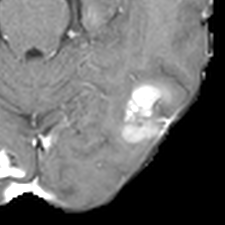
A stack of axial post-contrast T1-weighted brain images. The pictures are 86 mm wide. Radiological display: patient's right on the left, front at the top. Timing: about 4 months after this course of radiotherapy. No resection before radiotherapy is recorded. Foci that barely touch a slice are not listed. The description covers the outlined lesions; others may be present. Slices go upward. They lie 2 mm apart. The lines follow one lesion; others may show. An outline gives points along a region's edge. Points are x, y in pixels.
Slice 1: the lesion has no outline here.
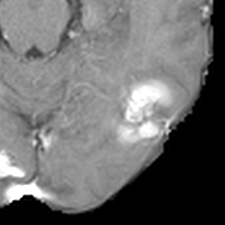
Slice 2: 13 × 12 mm, outline 131,93 151,99 156,105 156,113 144,122 128,122 124,117 124,103.
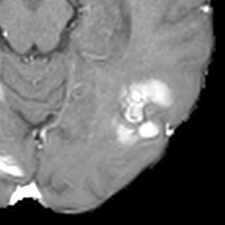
Slice 3: 17 × 13 mm, outline 136,88 145,88 150,93 156,113 145,127 125,127 122,124 122,104.
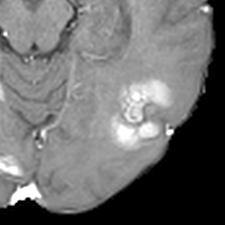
Slice 4: 16 × 11 mm, faint, outline 134,89 149,94 149,113 140,124 125,128 118,121 118,110.
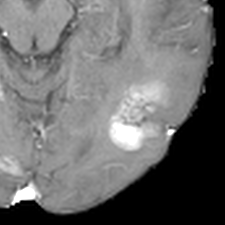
Slice 5: 9 × 8 mm, faint, outline 129,103 135,104 143,113 143,118 135,125 129,125 122,119 122,109.
The images show a metastatic lesion in the left temporo-occipital region. It measures 17 × 13 mm in the axial plane and 8 mm in total height, with a volume of 0.78 mL.